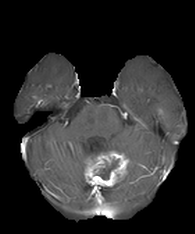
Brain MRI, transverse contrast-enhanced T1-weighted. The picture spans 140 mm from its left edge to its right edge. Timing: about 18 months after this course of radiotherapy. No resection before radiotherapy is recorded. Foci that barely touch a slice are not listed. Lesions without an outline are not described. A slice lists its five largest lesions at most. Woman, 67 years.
A metastasis on both sides of the midline measures 35 × 27 mm. It has a non-enhancing center.